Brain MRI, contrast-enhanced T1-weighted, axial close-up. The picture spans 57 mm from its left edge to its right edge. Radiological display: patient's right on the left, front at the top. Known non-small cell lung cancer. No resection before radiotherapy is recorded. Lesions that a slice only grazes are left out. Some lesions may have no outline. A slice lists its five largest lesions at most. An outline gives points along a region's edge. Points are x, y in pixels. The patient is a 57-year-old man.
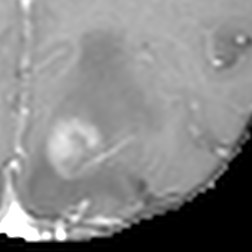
There is an enhancing mass in the left parieto-occipital region, measuring 15 × 14 mm. It has a non-enhancing center. In the picture: outline 73,116 94,121 106,140 105,160 87,181 61,180 46,164 50,129.